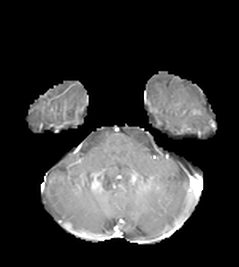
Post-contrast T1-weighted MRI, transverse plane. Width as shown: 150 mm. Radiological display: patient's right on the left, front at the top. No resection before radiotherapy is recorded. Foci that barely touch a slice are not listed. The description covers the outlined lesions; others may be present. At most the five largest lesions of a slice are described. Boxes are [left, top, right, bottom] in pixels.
An enhancing metastasis at the surface of the right cerebellar hemisphere measures 7 × 5 mm. Position: box [63, 222, 73, 230].